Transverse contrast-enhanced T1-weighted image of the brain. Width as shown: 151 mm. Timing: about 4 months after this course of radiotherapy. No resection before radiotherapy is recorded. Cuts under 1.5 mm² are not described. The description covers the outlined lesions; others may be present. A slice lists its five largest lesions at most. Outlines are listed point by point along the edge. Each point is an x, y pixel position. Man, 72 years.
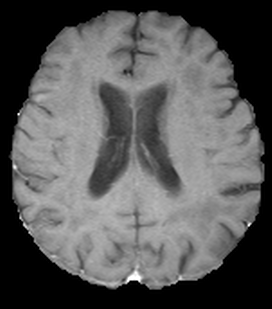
A poorly enhancing lesion in the right frontal lobe measures 6 × 4 mm. Location in the picture: outline 40,95 44,95 45,96 45,99 43,101 40,101 39,102 36,102 36,101 35,99 36,98 36,97 37,97.